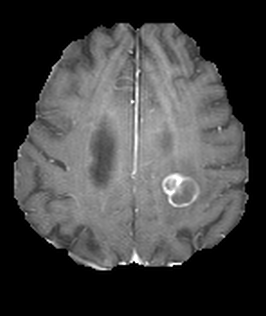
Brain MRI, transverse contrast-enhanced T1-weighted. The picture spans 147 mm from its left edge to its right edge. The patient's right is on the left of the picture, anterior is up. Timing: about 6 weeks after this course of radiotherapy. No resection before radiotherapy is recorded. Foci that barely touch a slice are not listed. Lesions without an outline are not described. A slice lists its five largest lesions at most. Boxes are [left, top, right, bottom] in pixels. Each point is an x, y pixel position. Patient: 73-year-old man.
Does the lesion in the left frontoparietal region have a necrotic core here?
Yes, a necrotic core is outlined in it.
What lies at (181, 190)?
A ring-enhancing lesion in the left frontoparietal region measures 23 × 19 mm. It is partly non-enhancing, probably from necrosis.
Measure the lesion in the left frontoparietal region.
About 23 × 19 mm.